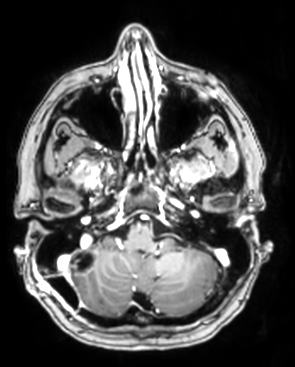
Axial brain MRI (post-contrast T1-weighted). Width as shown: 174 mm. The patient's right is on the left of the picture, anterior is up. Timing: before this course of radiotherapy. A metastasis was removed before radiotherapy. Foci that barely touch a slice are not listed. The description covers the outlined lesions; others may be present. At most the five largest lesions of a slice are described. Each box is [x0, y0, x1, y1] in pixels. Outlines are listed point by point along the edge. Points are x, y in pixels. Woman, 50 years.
- Over the right cerebellar hemisphere there is outlined tissue at the site of surgery, 20 mm from end to end in two parts. It barely stands out from the surrounding brain here. In the picture: parts at outline 98,260 98,265 97,267 95,268 93,272 89,275 87,276 75,276 74,275 74,268 76,267 76,273 77,274 85,274 91,269 91,268 96,263 96,261 and box [93, 249, 98, 254].